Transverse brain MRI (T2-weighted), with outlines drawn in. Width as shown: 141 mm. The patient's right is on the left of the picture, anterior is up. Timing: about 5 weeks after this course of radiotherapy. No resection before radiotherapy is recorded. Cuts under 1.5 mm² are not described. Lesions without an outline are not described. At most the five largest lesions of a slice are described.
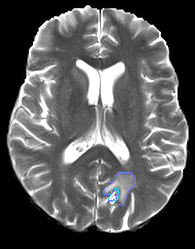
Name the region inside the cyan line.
A lesion, 10 × 6 mm, lies in the left parieto-occipital region.
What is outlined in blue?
T2-bright signal (edema or treatment change), covering 2.9 cm² of this slice.